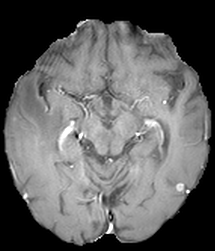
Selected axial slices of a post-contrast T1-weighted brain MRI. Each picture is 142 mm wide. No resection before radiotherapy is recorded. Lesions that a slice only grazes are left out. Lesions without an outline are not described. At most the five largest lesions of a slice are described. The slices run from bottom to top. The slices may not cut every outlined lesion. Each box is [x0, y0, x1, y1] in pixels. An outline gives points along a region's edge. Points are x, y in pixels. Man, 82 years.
Slice 1: Metastasis in the left temporo-occipital region, 7 × 6 mm.
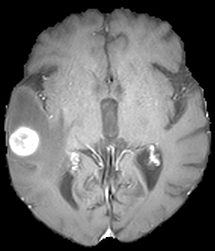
Slice 2: Enhancing lesion in the right temporoparietal region, 23 × 21 mm.
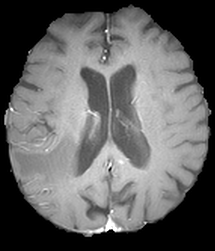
Slice 3: Faint lesion in the left cerebral hemisphere, 5 × 4 mm, box [117, 158, 124, 165].
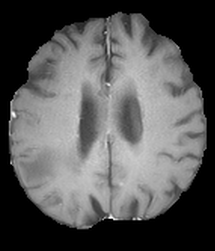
Slice 4: Poorly enhancing lesion in the left parietal lobe, 5 mm, box [118, 182, 125, 187].
Findings: Four metastases are outlined on this exam, with a total volume of 5.9 mL. The largest by volume, 23 × 21 mm, is in the right temporoparietal region.
Impression: Multiple brain metastases.